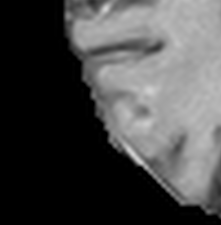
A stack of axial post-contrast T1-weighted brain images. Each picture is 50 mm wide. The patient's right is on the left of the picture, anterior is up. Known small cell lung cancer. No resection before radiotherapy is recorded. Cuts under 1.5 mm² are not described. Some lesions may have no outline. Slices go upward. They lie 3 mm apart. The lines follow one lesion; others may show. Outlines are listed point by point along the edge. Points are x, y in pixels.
Slice 1: the lesion has no outline here.
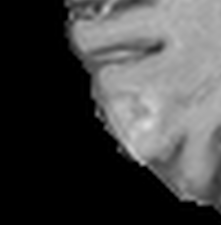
Slice 2: 8 × 6 mm, faint, outline (144, 98) (161, 108) (163, 118) (143, 136) (134, 129) (134, 106).
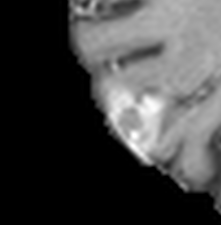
Slice 3: 19 × 14 mm, with a necrotic core, outline (112, 86) (123, 86) (140, 97) (154, 95) (161, 101) (162, 113) (153, 126) (157, 137) (144, 162) (136, 161) (109, 134) (108, 90).
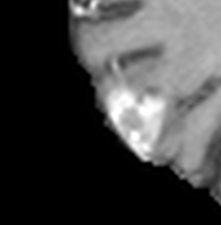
Slice 4: 16 × 13 mm, with a necrotic core, outline (115, 91) (129, 91) (138, 103) (148, 97) (161, 101) (161, 129) (142, 156) (120, 144) (113, 133) (108, 103).
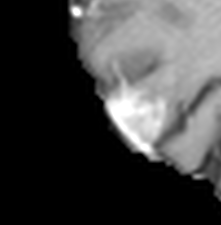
Slice 5: 17 × 14 mm, outline (124, 82) (166, 102) (166, 128) (152, 152) (140, 152) (104, 111) (105, 96).
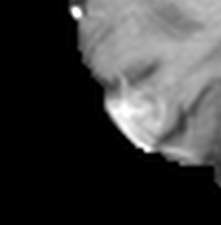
Slice 6: 14 × 9 mm, outline (122, 99) (148, 106) (157, 124) (157, 146) (152, 152) (135, 147) (109, 121) (109, 110).
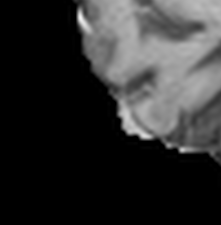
Slice 7: the lesion has no outline here.
The images show an enhancing metastasis in the right parieto-occipital region. It measures 19 × 14 mm in the axial plane and 14 mm in total height, with a volume of 1.5 mL. The non-enhancing core makes up 10% of its volume.